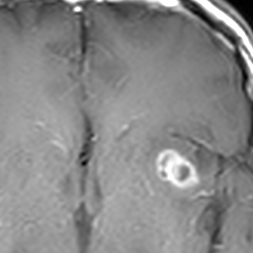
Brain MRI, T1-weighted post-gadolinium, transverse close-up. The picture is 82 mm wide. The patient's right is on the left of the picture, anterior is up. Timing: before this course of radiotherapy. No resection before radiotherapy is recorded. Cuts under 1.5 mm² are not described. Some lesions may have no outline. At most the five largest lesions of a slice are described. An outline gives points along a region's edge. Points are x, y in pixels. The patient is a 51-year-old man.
There is an enhancing lesion in the left subinsular region, measuring 18 × 11 mm. A small part of it does not enhance. Location in the picture: outline 162,149 174,149 186,156 195,165 201,184 179,193 161,181 156,174 156,153.